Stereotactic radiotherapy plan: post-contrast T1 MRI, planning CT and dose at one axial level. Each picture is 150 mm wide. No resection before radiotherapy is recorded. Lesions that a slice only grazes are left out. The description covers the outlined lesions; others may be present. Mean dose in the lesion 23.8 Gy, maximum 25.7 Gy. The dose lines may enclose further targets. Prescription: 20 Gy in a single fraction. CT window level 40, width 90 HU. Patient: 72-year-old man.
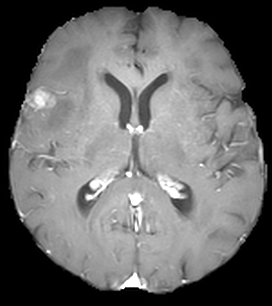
A metastasis in the right frontal lobe measures 16 × 12 mm.
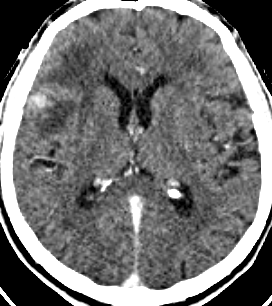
Planning CT at the same level.
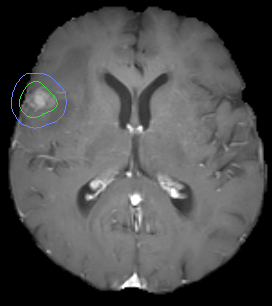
MRI with isodose lines: the green line is the prescription dose and the blue line half of it.
On this slice all or nearly all of the lesion lies inside the prescription line. The prescription dose covers 96% of the lesion's volume. The half-dose line encloses 31 × 30 mm on this slice.